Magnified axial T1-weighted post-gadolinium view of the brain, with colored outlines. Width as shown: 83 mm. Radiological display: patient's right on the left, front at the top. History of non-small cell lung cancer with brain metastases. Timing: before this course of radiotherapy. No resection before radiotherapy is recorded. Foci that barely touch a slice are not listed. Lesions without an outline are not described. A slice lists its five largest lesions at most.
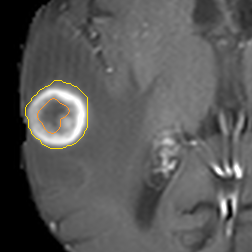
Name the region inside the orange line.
The necrotic core, 11 × 10 mm.
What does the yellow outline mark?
There is an enhancing lesion in the right temporoparietal region, measuring 22 × 21 mm. Its center does not enhance, in keeping with necrosis.